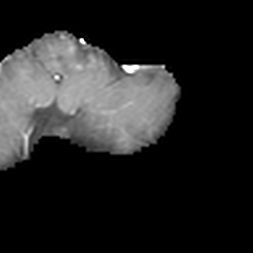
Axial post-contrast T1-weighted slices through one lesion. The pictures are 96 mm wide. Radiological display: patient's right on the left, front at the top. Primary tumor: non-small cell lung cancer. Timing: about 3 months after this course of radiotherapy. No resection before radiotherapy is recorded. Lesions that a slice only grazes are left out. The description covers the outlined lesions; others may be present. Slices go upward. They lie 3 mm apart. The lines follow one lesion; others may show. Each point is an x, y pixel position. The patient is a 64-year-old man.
Slice 1: the lesion has no outline here.
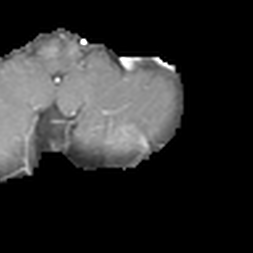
Slice 2: 16 × 15 mm, faint, (128, 145).
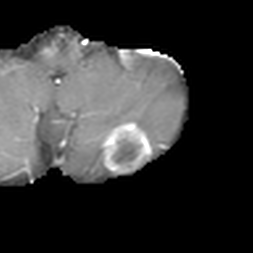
Slice 3: 22 × 19 mm, with a necrotic core, (125, 148).
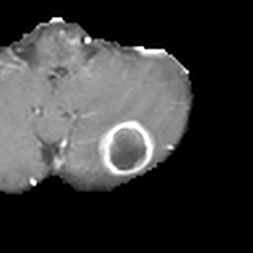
Slice 4: 24 × 21 mm, with a necrotic core, (125, 147).
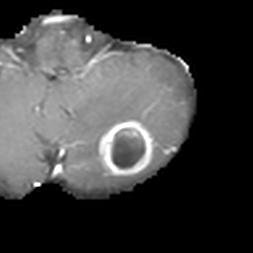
Slice 5: 24 × 22 mm, with a necrotic core, (125, 149).
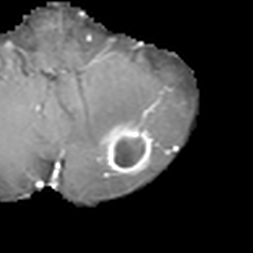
Slice 6: 21 × 19 mm, with a necrotic core, (130, 149).
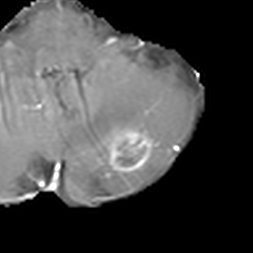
Slice 7: 19 × 16 mm, with a necrotic core, (130, 150).
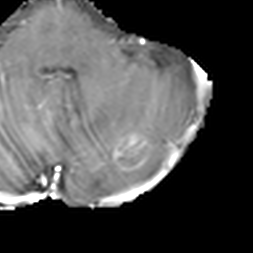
Slice 8: 16 × 13 mm, faint, (132, 151).
- The images show a metastasis in the left cerebellar hemisphere.
- Overall size: 24 × 22 mm axially, 20 mm craniocaudally; volume 5.3 mL.
- The non-enhancing core makes up 29% of its volume.